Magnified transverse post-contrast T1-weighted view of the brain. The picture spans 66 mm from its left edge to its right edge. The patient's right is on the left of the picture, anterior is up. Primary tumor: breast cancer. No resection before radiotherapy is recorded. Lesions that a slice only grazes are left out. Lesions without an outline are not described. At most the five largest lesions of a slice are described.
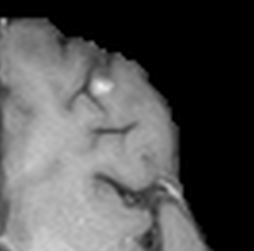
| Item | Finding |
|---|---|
| Lesion 1 | metastasis at the surface of the left frontal lobe, 6 × 5 mm |